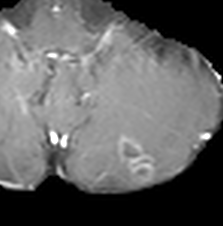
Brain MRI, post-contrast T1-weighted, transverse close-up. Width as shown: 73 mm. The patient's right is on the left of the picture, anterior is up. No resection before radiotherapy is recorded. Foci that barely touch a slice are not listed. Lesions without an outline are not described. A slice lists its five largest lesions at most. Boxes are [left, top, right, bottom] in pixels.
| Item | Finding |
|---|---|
| Lesion 1 | faint lesion in the left cerebellar hemisphere, 18 × 11 mm; box [114, 136, 154, 182] |